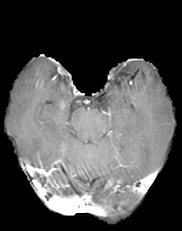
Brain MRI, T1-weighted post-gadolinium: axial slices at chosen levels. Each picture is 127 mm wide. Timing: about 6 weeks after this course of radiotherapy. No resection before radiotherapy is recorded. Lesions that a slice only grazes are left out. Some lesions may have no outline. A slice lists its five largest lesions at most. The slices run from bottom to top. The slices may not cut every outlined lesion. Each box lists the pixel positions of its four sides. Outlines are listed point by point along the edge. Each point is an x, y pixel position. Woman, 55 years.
Slice 1: Faint lesion in the right temporal lobe, 6 × 5 mm, (62, 105).
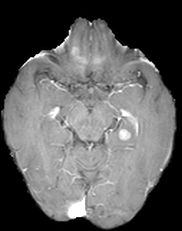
Slice 2: Enhancing lesion in the left cerebral hemisphere, 10 × 9 mm, (124, 135).
Findings: The exam shows two outlined metastases, 0.73 mL in all. The largest by volume, 10 × 9 mm, is in the left cerebral hemisphere.
Impression: Multiple brain metastases.